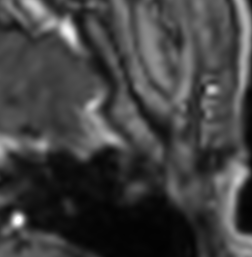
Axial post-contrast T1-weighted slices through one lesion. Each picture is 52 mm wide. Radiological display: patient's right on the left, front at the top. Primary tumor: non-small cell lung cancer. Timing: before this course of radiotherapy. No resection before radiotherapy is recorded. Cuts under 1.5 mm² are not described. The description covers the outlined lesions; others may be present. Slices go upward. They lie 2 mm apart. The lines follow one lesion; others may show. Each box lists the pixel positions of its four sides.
Slice 1: the lesion has no outline here.
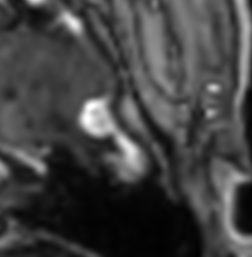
Slice 2: 8 × 8 mm, box left=80, top=99, right=114, bottom=138.
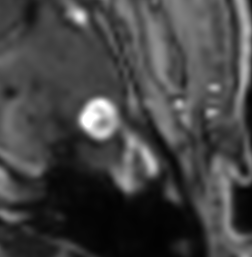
Slice 3: 11 × 9 mm, box left=75, top=94, right=119, bottom=143.
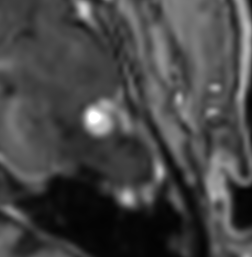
Slice 4: 10 × 8 mm, box left=80, top=99, right=119, bottom=139.
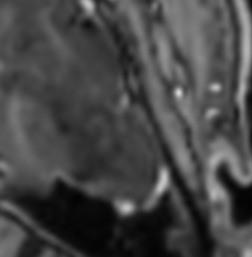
Slice 5: 4 mm, faint, box left=90, top=114, right=105, bottom=129.
The images show a metastasis in the left temporal lobe. It measures 11 × 9 mm in the axial plane and 8 mm in total height, with a volume of 0.34 mL.